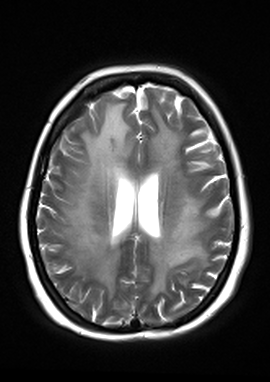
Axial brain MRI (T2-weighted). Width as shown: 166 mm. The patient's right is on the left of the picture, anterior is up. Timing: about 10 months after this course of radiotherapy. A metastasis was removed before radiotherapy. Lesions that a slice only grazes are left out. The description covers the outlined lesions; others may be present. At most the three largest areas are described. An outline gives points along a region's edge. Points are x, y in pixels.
A lesion of 10 × 7 mm in the right cerebral hemisphere has surrounding bright signal, in keeping with edema, over 84 × 32 mm. Extent of the bright signal: outline 121,103 125,104 122,114 130,127 127,138 132,151 122,161 125,174 119,177 111,201 101,200 97,193 93,195 93,224 85,234 71,226 65,215 65,209 73,204 75,173 86,159 86,146 81,137 83,132 96,133 106,106, leaving out outline 109,137 115,137 117,139 117,148 113,153 108,150.